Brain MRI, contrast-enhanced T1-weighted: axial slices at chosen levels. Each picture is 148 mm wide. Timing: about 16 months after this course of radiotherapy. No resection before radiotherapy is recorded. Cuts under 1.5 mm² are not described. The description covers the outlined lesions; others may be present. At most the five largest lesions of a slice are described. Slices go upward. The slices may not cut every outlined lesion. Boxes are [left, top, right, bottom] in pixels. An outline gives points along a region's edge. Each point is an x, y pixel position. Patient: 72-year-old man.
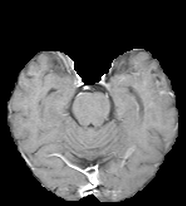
Slice 1: Poorly enhancing lesion in the left occipital region, 5 mm, box [112, 194, 117, 199].
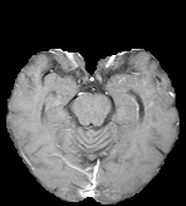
Slice 2: Faint lesion in the left occipital region, 4 mm, box [112, 195, 117, 199].
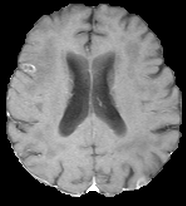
Slice 3: Poorly enhancing lesion in the right frontal lobe, 14 × 9 mm, outline 22,63 34,64 37,68 37,72 36,73 27,73 23,71 21,69 21,64.
Number of metastases: three; total tumor volume 0.79 mL. The largest by volume, 14 × 9 mm, is in the right frontal lobe.